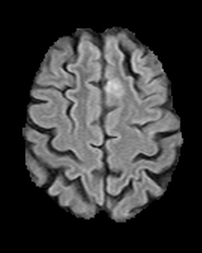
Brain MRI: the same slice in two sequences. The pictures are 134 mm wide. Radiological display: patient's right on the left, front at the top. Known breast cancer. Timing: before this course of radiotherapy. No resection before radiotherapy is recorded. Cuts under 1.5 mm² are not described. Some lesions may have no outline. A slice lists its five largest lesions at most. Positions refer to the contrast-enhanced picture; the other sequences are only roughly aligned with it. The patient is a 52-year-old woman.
FLAIR image.
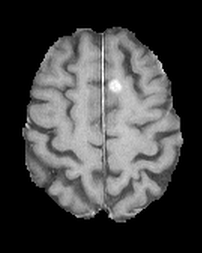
Post-contrast T1-weighted image.
An enhancing metastasis, 11 × 9 mm, lies in the left frontal lobe. T2/FLAIR-bright signal around it, in keeping with edema, spans 15 × 10 mm.